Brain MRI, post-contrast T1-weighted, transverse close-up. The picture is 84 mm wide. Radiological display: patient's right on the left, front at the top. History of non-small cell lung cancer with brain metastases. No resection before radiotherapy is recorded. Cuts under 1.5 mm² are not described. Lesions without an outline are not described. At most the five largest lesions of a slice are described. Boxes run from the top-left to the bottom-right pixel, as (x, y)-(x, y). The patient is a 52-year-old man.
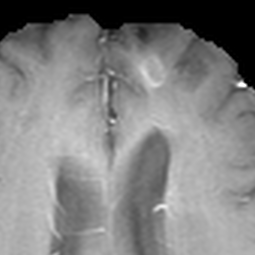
In the left frontal lobe there is a metastasis, 13 × 9 mm. Its center does not enhance, in keeping with necrosis. In the picture: box (138, 53)-(168, 90).